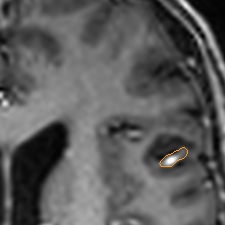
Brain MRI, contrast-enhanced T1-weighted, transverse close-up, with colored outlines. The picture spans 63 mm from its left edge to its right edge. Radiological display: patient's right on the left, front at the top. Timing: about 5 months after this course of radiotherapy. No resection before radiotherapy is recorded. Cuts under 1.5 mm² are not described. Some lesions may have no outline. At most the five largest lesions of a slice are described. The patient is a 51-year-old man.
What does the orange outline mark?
An enhancing metastasis, 8 × 3 mm, lies in the left frontal lobe.